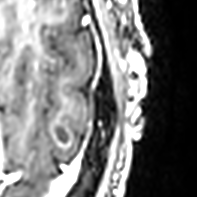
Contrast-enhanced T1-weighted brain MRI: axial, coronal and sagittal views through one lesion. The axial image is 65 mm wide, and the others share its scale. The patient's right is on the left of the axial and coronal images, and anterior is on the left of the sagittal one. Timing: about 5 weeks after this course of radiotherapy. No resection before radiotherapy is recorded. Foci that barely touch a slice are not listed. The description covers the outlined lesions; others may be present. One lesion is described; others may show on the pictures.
Axial: 10 × 7 mm.
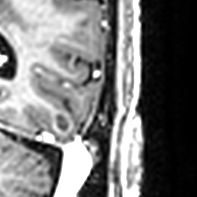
Coronal: 9 × 7 mm.
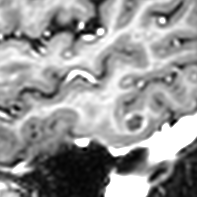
Sagittal: 9 × 8 mm.
Findings: The images show a ring-enhancing metastasis in the left temporal lobe. It measures 10 × 7 mm in the axial plane and 7 mm in total height, with a volume of 0.27 mL. The non-enhancing core makes up 30% of its volume.